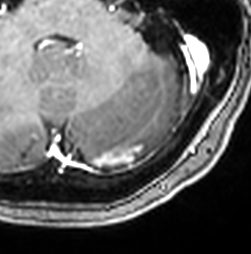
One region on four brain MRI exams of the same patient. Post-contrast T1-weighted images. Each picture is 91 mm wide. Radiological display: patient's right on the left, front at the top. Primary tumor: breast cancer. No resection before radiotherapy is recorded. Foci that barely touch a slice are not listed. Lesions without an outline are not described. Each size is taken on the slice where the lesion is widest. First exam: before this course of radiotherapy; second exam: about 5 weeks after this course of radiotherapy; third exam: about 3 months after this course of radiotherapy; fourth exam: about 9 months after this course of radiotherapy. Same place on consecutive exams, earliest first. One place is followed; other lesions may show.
First exam: 20 × 7 mm, 0.65 mL.
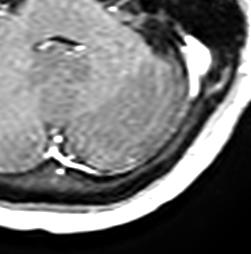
Second exam: no lesion outlined at this place.
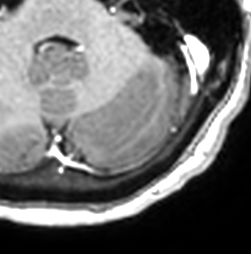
Third exam: no lesion outlined at this place.
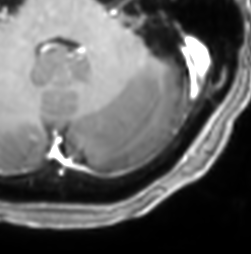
Fourth exam: no lesion outlined at this place.
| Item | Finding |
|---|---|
| Lesion | metastasis in the left cerebellar hemisphere |
| Second exam | is not outlined any more (20 mm before) |
| Third exam | still has no outline |
| Fourth exam | still has no outline |